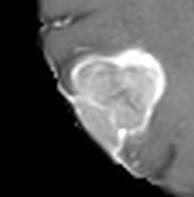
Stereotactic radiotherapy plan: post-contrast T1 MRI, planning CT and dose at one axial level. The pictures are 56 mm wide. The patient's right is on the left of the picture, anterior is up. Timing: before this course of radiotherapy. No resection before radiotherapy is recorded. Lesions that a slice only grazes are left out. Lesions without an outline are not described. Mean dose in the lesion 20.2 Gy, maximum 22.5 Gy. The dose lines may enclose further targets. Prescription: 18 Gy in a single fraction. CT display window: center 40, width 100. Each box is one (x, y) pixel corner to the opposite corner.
There is an enhancing mass in the right parieto-occipital region, measuring 35 × 29 mm. In the picture: box (69, 41) to (168, 161).
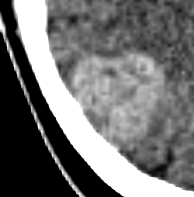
Planning CT at the same level.
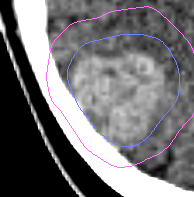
CT with isodose lines: the blue line is the prescription dose and the magenta line half of it.
Findings: The prescription line encloses part of the lesion on this slice. The prescription dose covers 86% of the lesion's volume.